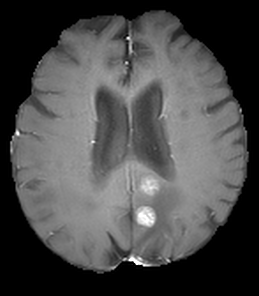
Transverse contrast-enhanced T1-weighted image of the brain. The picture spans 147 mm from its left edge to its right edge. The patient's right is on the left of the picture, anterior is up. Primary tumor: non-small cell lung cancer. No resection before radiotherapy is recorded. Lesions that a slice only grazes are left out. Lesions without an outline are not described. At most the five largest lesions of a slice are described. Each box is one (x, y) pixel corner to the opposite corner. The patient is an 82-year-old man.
{"outlined lesions": 2, "lesion 1": "enhancing lesion in the left parietal lobe, 14 × 13 mm; box (134, 206) to (157, 228)", "lesion 2": "enhancing mass in the left cerebral hemisphere, 12 × 11 mm; box (140, 176) to (159, 196)"}